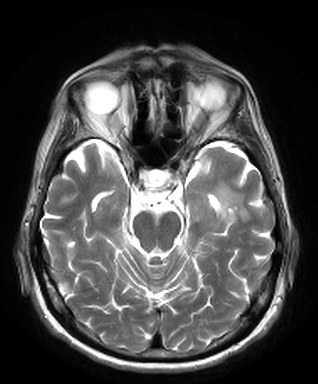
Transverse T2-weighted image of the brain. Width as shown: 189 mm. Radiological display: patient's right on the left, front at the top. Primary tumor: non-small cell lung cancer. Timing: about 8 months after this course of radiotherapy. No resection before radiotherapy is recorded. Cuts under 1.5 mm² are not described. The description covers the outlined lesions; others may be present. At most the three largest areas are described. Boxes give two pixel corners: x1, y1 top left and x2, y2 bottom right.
{"edema 1": "30 × 21 mm in the left temporal lobe; box x1=213 y1=179 x2=250 y2=223"}